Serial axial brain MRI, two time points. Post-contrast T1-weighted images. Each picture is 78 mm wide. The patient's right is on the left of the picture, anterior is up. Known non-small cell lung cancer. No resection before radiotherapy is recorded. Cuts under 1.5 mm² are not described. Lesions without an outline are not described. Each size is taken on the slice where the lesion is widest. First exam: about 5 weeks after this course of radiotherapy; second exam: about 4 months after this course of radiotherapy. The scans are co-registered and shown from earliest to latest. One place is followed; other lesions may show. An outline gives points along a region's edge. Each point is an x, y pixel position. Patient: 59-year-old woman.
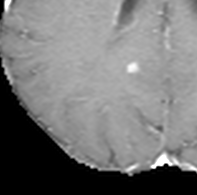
First exam: 7 × 6 mm, 0.19 mL, outline (130, 62) (137, 62) (141, 66) (140, 70) (136, 73) (126, 72) (125, 67).
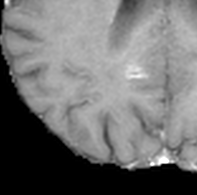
Second exam: 11 × 8 mm, 0.33 mL, outline (132, 61) (142, 67) (150, 79) (126, 81) (122, 71).
Findings: A lesion in the right parietal lobe is followed. On the second exam, it is larger: 11 mm, previously 7 mm.
Impression: Larger lesion in the right parietal lobe.